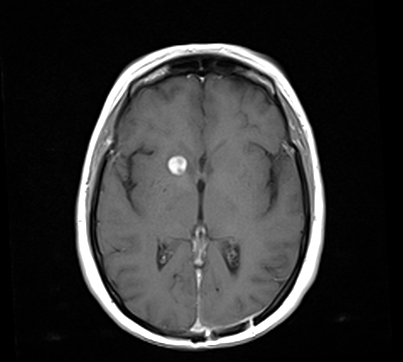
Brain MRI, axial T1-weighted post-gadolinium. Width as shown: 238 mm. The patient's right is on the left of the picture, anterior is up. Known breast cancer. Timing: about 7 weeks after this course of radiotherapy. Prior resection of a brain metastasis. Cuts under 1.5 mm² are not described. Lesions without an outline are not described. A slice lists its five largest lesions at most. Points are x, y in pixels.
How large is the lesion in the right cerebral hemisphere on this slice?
About 14 × 13 mm.
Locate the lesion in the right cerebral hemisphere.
(177, 165).